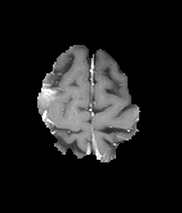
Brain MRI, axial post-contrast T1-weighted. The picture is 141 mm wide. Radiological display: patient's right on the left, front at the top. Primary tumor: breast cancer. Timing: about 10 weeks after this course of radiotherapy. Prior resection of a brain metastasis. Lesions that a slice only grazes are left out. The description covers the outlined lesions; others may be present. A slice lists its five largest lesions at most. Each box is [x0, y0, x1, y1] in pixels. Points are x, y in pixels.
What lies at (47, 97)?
Over the right frontoparietal region there is enhancing tissue at the operated site, 19 × 13 mm.
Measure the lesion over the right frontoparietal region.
About 19 × 13 mm.
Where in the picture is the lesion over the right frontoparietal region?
Box [38, 89, 58, 110].